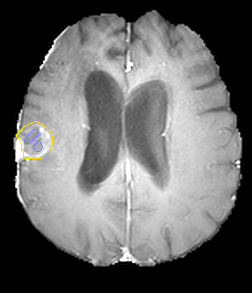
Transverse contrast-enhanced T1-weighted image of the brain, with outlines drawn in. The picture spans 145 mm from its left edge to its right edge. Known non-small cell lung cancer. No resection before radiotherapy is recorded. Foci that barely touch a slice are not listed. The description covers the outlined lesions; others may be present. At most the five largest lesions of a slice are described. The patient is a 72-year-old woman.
Yellow: tumor; blue: necrotic core.
Findings: In the right frontoparietal region there is a faint lesion, 22 × 21 mm.